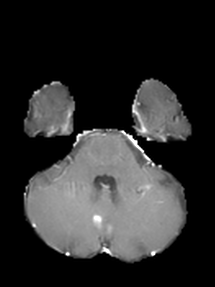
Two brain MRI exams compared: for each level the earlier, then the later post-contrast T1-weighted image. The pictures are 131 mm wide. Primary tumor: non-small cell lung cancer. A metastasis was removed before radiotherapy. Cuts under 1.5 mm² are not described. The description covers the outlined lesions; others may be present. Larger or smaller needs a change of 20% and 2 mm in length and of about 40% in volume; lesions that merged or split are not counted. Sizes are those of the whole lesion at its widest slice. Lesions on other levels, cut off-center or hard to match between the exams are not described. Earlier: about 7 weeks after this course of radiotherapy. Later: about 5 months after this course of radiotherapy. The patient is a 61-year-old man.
Level 1, earlier: lesion in the right medial cerebellum, 10 mm; lesion in the left medial cerebellum, 5 mm.
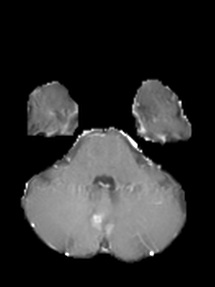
Level 1, later: the lesion in the right medial cerebellum measures 12 mm, previously 10 mm (volume 0.47 to 0.78 mL); the lesion in the left medial cerebellum has a volume of 0.31 mL, previously 0.08 mL.
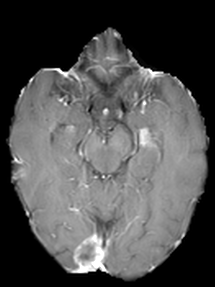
Level 2, earlier: enhancing tissue at the operated site near the tentorium on the right, 24 mm.
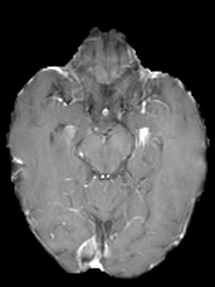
Level 2, later: the enhancing tissue at the operated site near the tentorium on the right decreased from 24 to 8 mm.
Findings: Outlined metastases on the whole exam apart from tissue at the site of surgery: three earlier, two now. Their volume is 1.1 mL, previously 0.54 mL. Among the lesions described: one smaller.